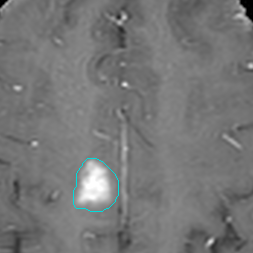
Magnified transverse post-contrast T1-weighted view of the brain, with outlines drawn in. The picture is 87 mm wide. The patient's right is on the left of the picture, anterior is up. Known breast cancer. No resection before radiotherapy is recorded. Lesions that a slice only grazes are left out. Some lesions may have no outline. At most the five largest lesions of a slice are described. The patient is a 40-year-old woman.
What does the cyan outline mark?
A metastatic lesion in the right frontoparietal region measures 19 × 17 mm.